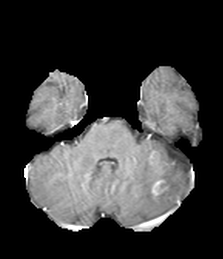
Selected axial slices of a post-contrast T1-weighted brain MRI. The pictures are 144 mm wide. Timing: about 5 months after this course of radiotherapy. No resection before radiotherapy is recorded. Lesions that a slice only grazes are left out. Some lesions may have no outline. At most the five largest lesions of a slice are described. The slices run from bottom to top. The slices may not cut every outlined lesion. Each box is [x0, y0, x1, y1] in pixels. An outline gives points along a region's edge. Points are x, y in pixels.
Slice 1: Lesion in the left posterior fossa, 11 × 10 mm, outline 152,151 161,154 159,165 148,165 146,162; metastasis in the left cerebellar hemisphere, 17 × 10 mm.
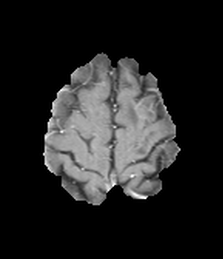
Slice 2: Poorly enhancing lesion in the left frontal lobe, 16 × 9 mm, outline 138,103 147,106 154,112 154,122 149,122 137,115.
- The exam shows three outlined metastases, 2.6 mL in all.
- The largest by volume lies in the left cerebellar hemisphere and measures 17 × 10 mm.